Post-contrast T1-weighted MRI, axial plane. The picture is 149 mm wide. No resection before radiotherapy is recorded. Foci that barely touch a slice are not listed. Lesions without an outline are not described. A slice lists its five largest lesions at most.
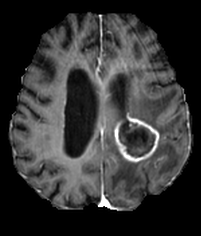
A ring-enhancing lesion in the left frontoparietal region measures 37 × 34 mm. It is ring-enhancing with central necrosis.